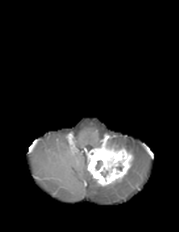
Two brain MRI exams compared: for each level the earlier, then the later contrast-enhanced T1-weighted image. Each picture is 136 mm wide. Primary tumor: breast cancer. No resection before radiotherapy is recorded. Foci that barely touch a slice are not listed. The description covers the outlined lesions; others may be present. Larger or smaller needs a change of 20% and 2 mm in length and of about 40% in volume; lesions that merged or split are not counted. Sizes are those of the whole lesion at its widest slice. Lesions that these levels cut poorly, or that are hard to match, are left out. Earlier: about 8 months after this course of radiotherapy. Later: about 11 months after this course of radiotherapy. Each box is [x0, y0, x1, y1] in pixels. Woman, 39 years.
Level 1, earlier: lesion in the left cerebellar hemisphere, 39 mm, box [87, 147, 134, 187].
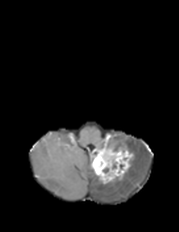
Level 1, later: the lesion in the left cerebellar hemisphere measures 36 mm against 39 mm before (volume 18 to 14 mL), box [92, 137, 135, 184].
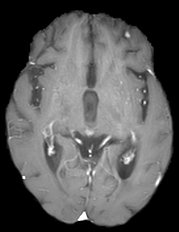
Level 2, earlier: lesion at the surface of the left frontal lobe, 7 mm, box [125, 31, 130, 38].
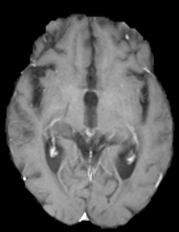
Level 2, later: the lesion at the surface of the left frontal lobe measures 6 mm against 7 mm before (volume 0.12 to 0.10 mL), box [125, 34, 130, 41].
- Outlined metastases on the whole exam: two earlier, two now.
- Their volume is 14 mL, previously 18 mL.